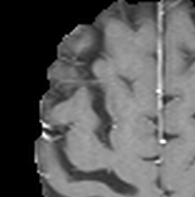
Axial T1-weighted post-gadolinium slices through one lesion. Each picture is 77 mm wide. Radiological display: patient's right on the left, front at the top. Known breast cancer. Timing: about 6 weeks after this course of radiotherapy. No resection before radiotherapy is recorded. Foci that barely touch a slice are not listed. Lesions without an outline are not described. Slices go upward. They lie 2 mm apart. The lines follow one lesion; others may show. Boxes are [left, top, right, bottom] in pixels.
Slice 1: the lesion has no outline here.
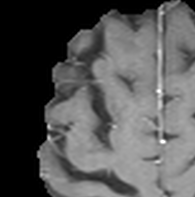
Slice 2: 4 mm, faint, box [144, 119, 152, 127].
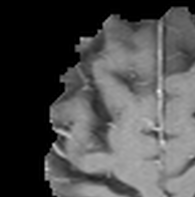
Slice 3: 5 × 5 mm, faint, box [143, 115, 155, 127].
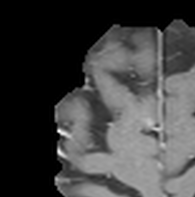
Slice 4: 5 mm, faint, box [144, 118, 155, 128].
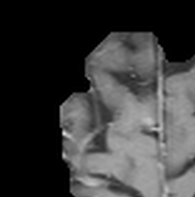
Slice 5: 6 × 5 mm, faint, box [143, 113, 156, 125].
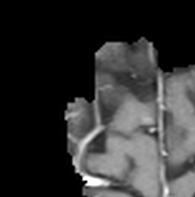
Slice 6: 4 mm, faint, box [143, 118, 152, 125].
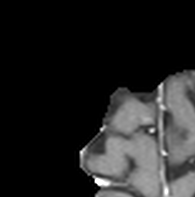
Slice 7: 3 mm, faint, box [143, 118, 150, 123].
- The images show an enhancing nodule in the paramedian frontal region.
- Overall size: 6 × 5 mm axially, 11 mm craniocaudally; volume 0.14 mL.